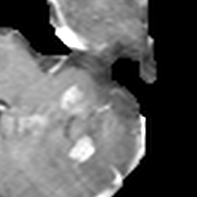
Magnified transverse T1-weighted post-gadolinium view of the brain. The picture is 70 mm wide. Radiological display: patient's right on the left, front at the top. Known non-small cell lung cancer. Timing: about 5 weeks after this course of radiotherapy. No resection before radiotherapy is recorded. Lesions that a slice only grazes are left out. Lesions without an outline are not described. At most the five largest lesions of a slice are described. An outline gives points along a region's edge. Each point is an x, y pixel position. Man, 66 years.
{"lesion 1": "enhancing lesion in the left cerebellar hemisphere, 28 × 11 mm in two parts; parts at outline (74, 83) (82, 85) (84, 98) (89, 104) (89, 116) (85, 120) (67, 114) (61, 108) (62, 94) and outline (84, 137) (92, 138) (95, 147) (92, 158) (81, 162) (69, 157) (75, 143)"}